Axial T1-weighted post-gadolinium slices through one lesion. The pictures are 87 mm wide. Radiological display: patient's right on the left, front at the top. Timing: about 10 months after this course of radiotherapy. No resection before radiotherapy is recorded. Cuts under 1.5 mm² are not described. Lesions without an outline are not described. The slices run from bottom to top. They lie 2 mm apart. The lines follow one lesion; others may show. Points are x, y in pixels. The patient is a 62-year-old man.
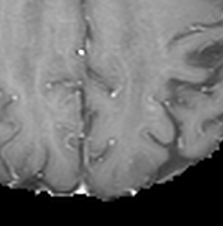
Slice 1: the lesion has no outline here.
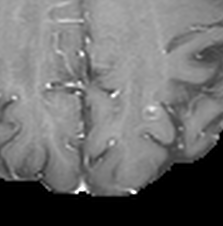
Slice 2: 8 × 6 mm, faint, (150, 113).
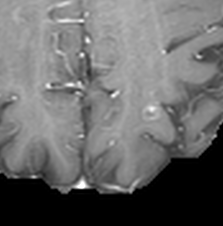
Slice 3: 8 × 7 mm, faint, (150, 114).
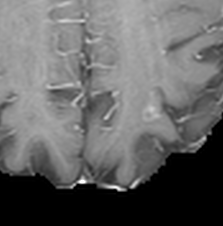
Slice 4: 7 × 6 mm, faint, (148, 114).
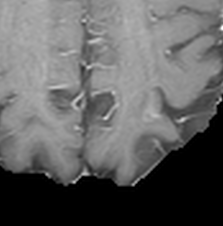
Slice 5: 5 mm, faint, (149, 112).
{"lesion": "enhancing metastasis in the left parietal lobe", "size": "8 × 7 mm axial, 8 mm high, 0.20 mL"}